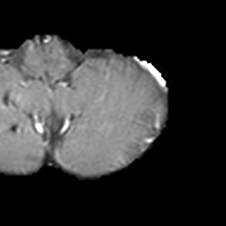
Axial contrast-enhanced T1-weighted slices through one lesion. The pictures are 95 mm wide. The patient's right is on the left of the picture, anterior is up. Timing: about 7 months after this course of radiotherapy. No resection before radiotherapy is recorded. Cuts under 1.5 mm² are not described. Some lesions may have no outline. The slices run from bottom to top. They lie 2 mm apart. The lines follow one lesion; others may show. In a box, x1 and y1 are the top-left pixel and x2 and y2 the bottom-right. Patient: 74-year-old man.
Slice 1: the lesion has no outline here.
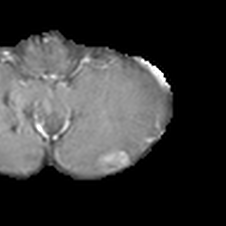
Slice 2: 13 × 7 mm, box x1=99 y1=152 x2=128 y2=171.
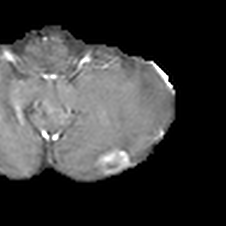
Slice 3: 12 × 10 mm, box x1=102 y1=151 x2=130 y2=173.
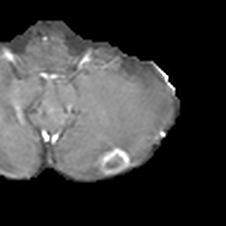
Slice 4: 13 × 10 mm, box x1=101 y1=147 x2=130 y2=173.
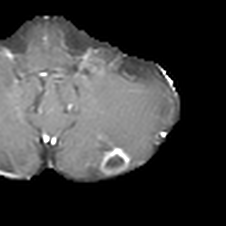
Slice 5: 13 × 11 mm, box x1=101 y1=149 x2=130 y2=175.
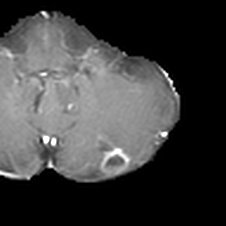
Slice 6: 12 × 10 mm, box x1=102 y1=149 x2=129 y2=173.
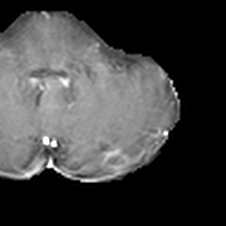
Slice 7: 11 × 8 mm, box x1=102 y1=149 x2=128 y2=168.
- The images show an enhancing lesion in the left cerebellar hemisphere.
- It measures 13 × 11 mm in the axial plane and 11 mm in total height, with a volume of 0.93 mL.